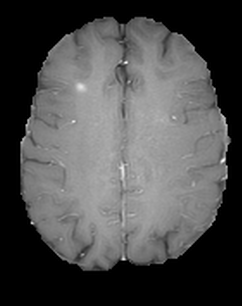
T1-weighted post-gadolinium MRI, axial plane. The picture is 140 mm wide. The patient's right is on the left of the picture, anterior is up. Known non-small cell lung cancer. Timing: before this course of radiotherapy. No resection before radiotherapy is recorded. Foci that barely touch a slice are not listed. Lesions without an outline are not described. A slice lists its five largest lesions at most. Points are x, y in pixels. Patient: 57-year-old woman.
{"lesion 1": "poorly enhancing lesion in the right frontal lobe, 9 × 8 mm; (81, 88)"}